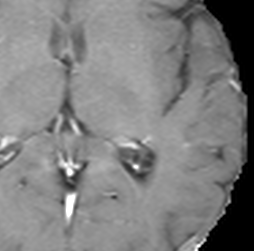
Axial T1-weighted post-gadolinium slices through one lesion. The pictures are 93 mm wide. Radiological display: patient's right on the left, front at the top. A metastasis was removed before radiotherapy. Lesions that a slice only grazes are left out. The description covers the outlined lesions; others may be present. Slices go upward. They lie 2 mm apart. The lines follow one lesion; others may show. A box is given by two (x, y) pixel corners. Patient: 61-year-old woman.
Slice 1: the lesion has no outline here.
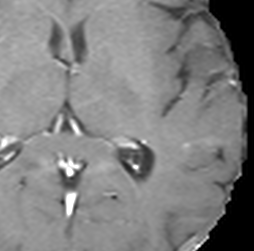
Slice 2: 11 × 6 mm, faint, box (201, 136)-(228, 152).
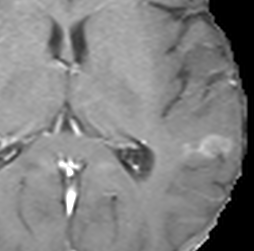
Slice 3: 20 × 10 mm, faint, box (182, 133)-(234, 160).
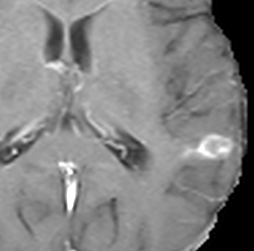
Slice 4: 21 × 12 mm, box (179, 133)-(234, 163).
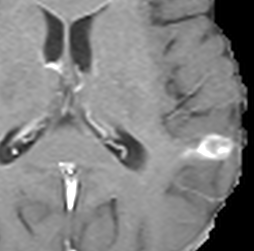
Slice 5: 19 × 10 mm, box (182, 133)-(234, 160).
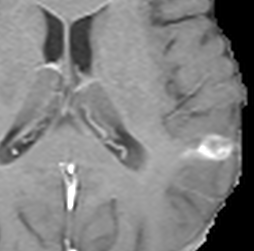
Slice 6: 20 × 11 mm, box (182, 133)-(234, 160).
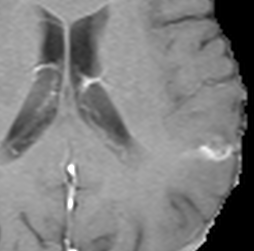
Slice 7: 12 × 10 mm, box (201, 135)-(233, 160).
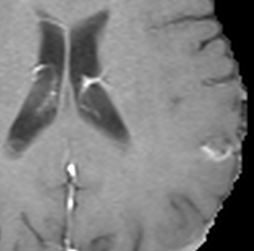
Slice 8: 12 × 8 mm, box (201, 138)-(234, 160).
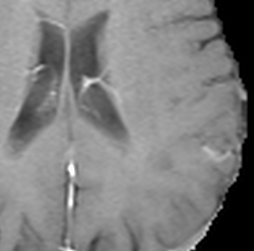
Slice 9: 9 × 6 mm, faint, box (203, 146)-(227, 160).
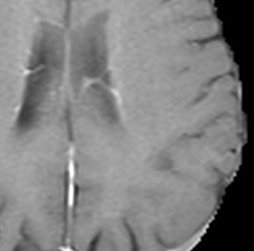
Slice 10: the lesion has no outline here.
- The images show enhancing tissue at the operated site in the left temporoparietal region.
- It measures 21 × 12 mm in the axial plane and 16 mm in total height, with a volume of 1.4 mL.